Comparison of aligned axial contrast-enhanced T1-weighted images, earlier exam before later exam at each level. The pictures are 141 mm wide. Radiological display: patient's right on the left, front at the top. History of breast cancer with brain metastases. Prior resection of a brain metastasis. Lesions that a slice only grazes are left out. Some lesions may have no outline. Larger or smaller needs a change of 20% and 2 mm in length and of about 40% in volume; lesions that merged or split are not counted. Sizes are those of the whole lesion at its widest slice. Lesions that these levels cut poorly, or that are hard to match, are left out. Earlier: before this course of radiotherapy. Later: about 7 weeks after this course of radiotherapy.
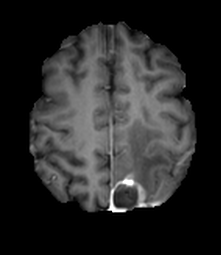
Level 1, earlier: enhancing tissue at the operated site in the left parieto-occipital region, 37 mm.
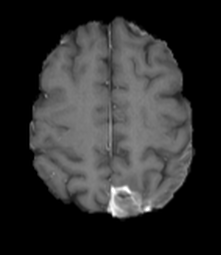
Level 1, later: the enhancing tissue at the operated site in the left parieto-occipital region decreased from 37 to 29 mm.
Outlined metastases on the whole exam apart from tissue at the site of surgery: none earlier, none now. Their volume is 0 mL, previously 0 mL. Among the lesions described: one smaller.